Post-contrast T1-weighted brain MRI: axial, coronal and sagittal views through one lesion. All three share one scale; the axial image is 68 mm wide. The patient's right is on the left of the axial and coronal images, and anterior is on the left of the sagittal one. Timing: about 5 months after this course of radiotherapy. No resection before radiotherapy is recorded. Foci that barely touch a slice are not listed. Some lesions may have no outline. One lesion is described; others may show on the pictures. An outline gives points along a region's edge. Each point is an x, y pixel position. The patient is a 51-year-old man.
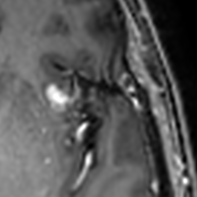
Axial: 13 × 10 mm, outline (50, 84) (68, 94) (79, 89) (83, 95) (76, 103) (59, 112) (51, 107) (50, 101) (45, 96) (45, 90).
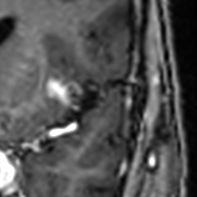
Coronal: 13 × 10 mm, outline (60, 75) (64, 76) (66, 82) (76, 82) (82, 86) (69, 106) (49, 97) (45, 87) (47, 77).
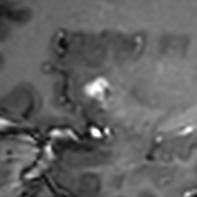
Sagittal: 10 × 9 mm, outline (95, 77) (105, 77) (109, 82) (105, 104) (96, 98) (89, 97) (85, 92) (86, 86).
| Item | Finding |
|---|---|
| Lesion | enhancing metastasis in the left subinsular region |
| Size | 13 × 10 mm axial, 12 mm high, 0.40 mL |